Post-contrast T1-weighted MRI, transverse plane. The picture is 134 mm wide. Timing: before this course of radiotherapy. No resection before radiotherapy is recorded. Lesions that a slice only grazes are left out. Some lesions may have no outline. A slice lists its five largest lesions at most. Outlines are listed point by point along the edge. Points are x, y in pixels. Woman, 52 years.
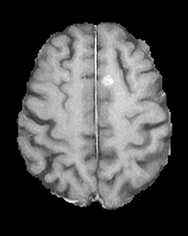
Findings: There is an enhancing nodule in the left frontal lobe, measuring 11 × 10 mm. Position: outline (106, 74) (112, 74) (116, 78) (115, 84) (111, 87) (107, 87) (102, 84) (102, 77).
Impression: Metastasis in the left frontal lobe.